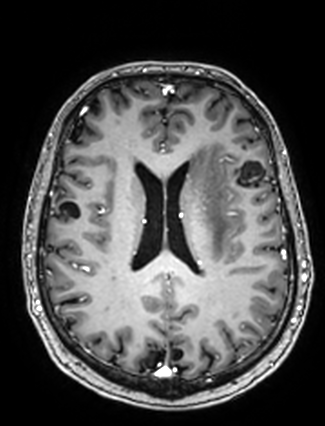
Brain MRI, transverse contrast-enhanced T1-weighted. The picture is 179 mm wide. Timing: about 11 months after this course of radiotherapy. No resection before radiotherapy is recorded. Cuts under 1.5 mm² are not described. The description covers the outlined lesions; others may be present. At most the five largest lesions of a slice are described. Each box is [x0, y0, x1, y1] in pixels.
There is a largely non-enhancing lesion in the left frontal lobe, measuring 15 × 11 mm. In the picture: box [238, 162, 261, 185].